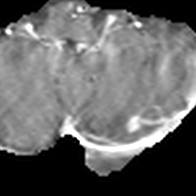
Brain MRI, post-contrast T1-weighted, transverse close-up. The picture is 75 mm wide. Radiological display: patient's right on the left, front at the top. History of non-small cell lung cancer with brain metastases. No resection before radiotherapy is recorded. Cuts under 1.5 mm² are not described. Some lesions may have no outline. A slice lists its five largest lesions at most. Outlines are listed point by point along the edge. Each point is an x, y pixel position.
Findings: In the left cerebellar hemisphere there is an enhancing metastasis, 9 × 7 mm. In the picture: outline 132,114 140,115 142,126 136,133 129,135 124,131 124,122.
Impression: Enhancing lesion in the left cerebellar hemisphere.